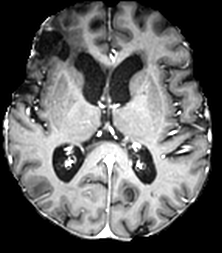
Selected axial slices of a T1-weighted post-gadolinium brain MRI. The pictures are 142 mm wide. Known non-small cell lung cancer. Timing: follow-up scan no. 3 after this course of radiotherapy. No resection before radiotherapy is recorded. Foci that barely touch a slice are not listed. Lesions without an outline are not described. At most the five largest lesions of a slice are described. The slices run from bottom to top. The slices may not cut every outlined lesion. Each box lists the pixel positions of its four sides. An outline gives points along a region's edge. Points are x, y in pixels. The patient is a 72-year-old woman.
Slice 1: Largely necrotic lesion in the left parieto-occipital region, 13 × 11 mm, outline (126, 185) (130, 185) (137, 192) (137, 202) (135, 204) (126, 204) (121, 199) (121, 192).
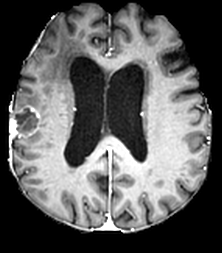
Slice 2: Ring-enhancing metastasis in the right frontoparietal region, 22 × 18 mm.
- Number of metastases: two; total tumor volume 4.3 mL.
- The largest by volume lies in the right frontoparietal region and measures 22 × 18 mm.